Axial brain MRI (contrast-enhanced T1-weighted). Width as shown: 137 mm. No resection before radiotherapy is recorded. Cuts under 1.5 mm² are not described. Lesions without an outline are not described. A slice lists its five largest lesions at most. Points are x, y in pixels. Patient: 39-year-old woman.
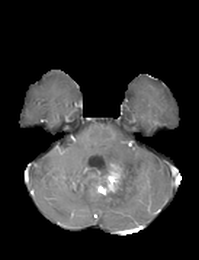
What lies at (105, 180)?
There is an enhancing metastasis in the left cerebellar hemisphere, measuring 30 × 28 mm.
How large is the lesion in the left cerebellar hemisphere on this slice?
About 30 × 28 mm.